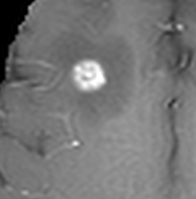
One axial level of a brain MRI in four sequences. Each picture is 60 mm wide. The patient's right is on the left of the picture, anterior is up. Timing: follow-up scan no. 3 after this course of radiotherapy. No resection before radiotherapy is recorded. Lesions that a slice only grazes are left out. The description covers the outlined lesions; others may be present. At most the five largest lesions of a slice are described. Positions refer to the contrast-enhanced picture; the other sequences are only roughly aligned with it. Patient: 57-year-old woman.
T1-weighted post-gadolinium image.
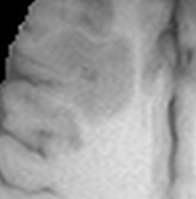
Unenhanced T1-weighted image.
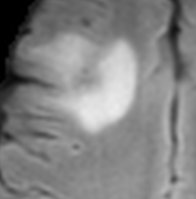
T2 FLAIR image.
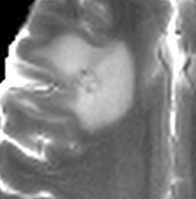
T2-weighted image.
There is a metastasis in the right frontal lobe, measuring 13 × 12 mm. Bright T2/FLAIR signal (edema or treatment change) of 33 × 29 mm surrounds it.